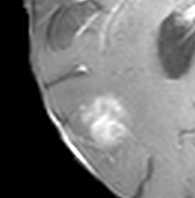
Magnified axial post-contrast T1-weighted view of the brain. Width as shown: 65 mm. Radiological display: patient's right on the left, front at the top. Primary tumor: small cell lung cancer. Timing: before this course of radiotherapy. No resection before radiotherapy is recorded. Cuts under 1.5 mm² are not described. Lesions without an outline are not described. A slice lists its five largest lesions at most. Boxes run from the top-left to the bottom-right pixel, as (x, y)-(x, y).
At the surface of the right cerebral hemisphere there is an enhancing metastasis, 2 mm. In the picture: box (65, 135)-(70, 141). In the right parieto-occipital region there is an enhancing lesion, 18 × 17 mm. Position: box (80, 94)-(127, 146).